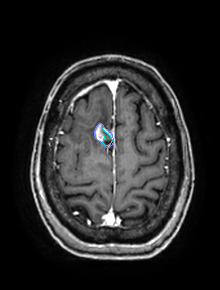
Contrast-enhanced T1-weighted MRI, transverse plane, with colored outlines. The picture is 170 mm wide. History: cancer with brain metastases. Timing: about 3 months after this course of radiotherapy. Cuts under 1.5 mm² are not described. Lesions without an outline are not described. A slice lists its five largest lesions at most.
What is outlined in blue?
In the right frontal lobe there is an enhancing metastasis, 20 × 13 mm. It is ring-enhancing with central necrosis.
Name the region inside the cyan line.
The necrotic core, 13 × 7 mm.